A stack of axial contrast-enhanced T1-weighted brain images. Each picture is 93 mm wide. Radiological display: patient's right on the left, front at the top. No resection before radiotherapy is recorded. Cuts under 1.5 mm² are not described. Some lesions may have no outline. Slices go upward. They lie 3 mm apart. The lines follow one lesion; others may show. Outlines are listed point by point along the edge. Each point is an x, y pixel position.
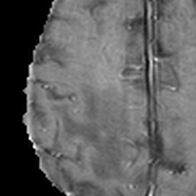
Slice 1: the lesion has no outline here.
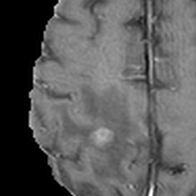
Slice 2: 12 × 9 mm, outline 102,127 113,131 115,137 112,143 106,146 98,146 90,136.
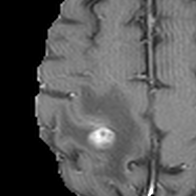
Slice 3: 12 × 11 mm, outline 100,127 109,128 115,137 114,145 109,149 100,149 90,142 92,132.
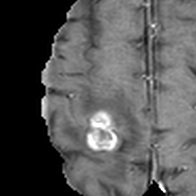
Slice 4: 20 × 16 mm, outline 100,111 110,114 113,118 112,129 119,140 119,146 109,153 93,151 85,143 85,133 90,127 90,117.
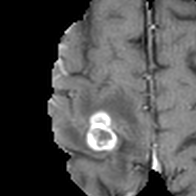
Slice 5: 21 × 16 mm, outline 103,110 111,114 113,126 119,136 117,146 109,153 93,151 86,140 90,127 90,115.
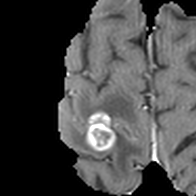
Slice 6: 19 × 14 mm, outline 98,111 104,111 111,118 111,124 117,136 117,142 105,151 92,148 86,136 90,125 89,119.
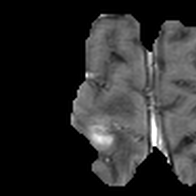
Slice 7: 13 × 10 mm, outline 95,125 105,127 115,137 109,149 102,149 92,142 90,130.
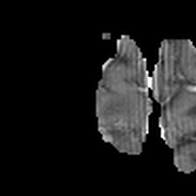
Slice 8: the lesion has no outline here.
Findings: The images show an enhancing lesion in the right frontoparietal region. Overall size: 21 × 16 mm axially, 18 mm craniocaudally; volume 2.7 mL.